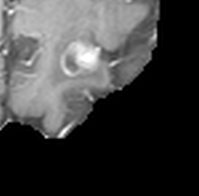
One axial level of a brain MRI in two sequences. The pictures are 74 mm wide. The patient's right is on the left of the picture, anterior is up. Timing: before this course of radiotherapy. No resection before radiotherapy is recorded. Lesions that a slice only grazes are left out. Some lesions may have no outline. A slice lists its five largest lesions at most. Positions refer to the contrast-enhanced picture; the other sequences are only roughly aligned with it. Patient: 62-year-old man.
Post-contrast T1-weighted image.
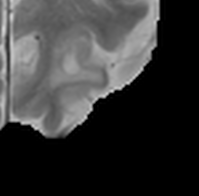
T2-weighted image.
A metastatic lesion in the left parietal lobe measures 18 × 14 mm. A necrotic, non-enhancing core lies within it. Bright T2/FLAIR signal (edema or treatment change) of 21 × 11 mm is outlined beside it.